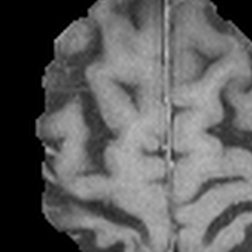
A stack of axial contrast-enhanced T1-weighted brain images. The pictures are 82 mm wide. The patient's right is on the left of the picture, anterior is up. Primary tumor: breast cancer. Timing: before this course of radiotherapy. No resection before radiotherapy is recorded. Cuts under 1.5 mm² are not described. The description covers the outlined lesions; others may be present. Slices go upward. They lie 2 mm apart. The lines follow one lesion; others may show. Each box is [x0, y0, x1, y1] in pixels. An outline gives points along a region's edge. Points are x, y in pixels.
Slice 1: the lesion has no outline here.
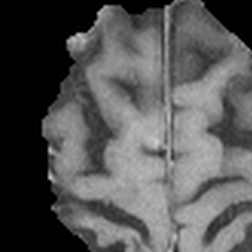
Slice 2: 4 mm, faint, box [149, 137, 160, 148].
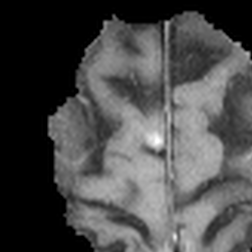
Slice 3: 7 × 6 mm, outline 150,131 158,131 166,139 159,152 146,145 146,135.
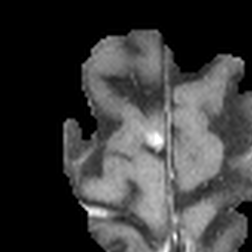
Slice 4: 9 × 7 mm, outline 150,128 167,128 168,141 161,149 150,149 146,145 144,137.
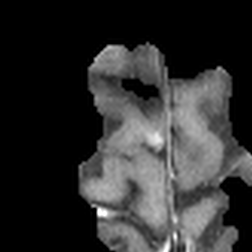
Slice 5: 8 × 7 mm, outline 144,131 158,131 163,134 164,146 156,150 147,149 143,145.
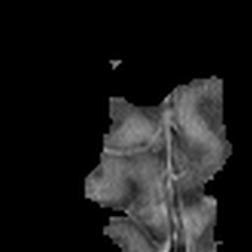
Slice 6: the lesion has no outline here.
- The images show a metastasis at the surface of the paramedian frontal region.
- It measures 9 × 7 mm in the axial plane and 8 mm in total height, with a volume of 0.23 mL.